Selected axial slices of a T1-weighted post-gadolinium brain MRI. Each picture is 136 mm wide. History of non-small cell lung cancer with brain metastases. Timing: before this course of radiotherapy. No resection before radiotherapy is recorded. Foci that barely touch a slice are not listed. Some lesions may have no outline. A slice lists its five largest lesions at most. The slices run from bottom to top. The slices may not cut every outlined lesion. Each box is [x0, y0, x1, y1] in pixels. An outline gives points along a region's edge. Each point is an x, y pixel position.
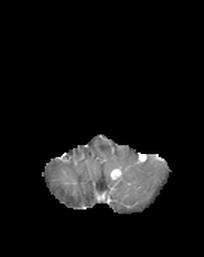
Slice 1: Enhancing lesion in the left medial cerebellum, 10 × 8 mm.
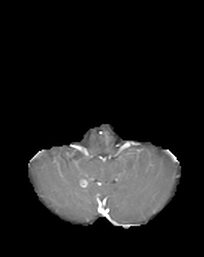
Slice 2: Enhancing lesion in the right cerebellar hemisphere, 8 × 6 mm.
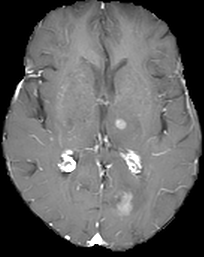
Slice 3: Enhancing lesion in the left parieto-occipital region, 20 × 16 mm; enhancing lesion in the left deep gray matter, 10 × 8 mm.
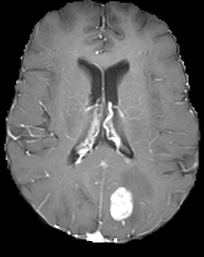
Slice 4: Enhancing mass in the left parieto-occipital region, 26 × 18 mm.
The exam shows four outlined metastases, 6.4 mL in all. The largest by volume lies in the left parieto-occipital region and measures 26 × 18 mm. Supratentorial: two; infratentorial: two.